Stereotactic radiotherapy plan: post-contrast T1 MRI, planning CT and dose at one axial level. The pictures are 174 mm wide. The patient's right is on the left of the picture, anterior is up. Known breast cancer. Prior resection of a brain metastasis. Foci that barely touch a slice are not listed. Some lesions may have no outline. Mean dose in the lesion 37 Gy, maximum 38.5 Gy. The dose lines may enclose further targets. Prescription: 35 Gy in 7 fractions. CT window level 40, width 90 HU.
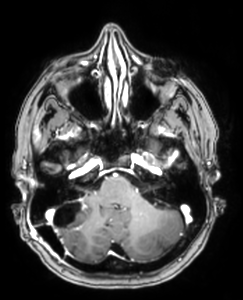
There is enhancing tissue at the operated site over the right cerebellar hemisphere, measuring 24 mm from end to end in two parts.
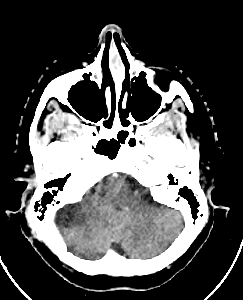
Planning CT at the same level.
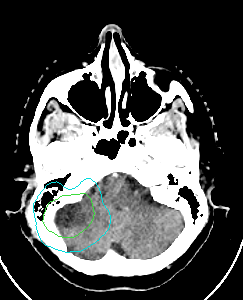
CT with isodose lines: the green line is the prescription dose and the cyan line half of it.
On this slice all or nearly all of the lesion lies inside the prescription line. The prescription dose covers 100% of the lesion's volume.